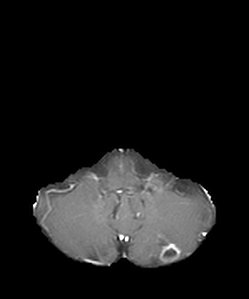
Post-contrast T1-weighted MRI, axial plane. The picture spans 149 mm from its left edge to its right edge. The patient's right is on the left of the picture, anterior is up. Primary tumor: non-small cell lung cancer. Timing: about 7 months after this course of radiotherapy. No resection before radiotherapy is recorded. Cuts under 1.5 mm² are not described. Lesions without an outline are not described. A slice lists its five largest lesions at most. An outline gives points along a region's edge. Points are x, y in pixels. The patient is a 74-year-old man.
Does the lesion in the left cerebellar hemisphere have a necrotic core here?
No necrotic core is outlined in it.
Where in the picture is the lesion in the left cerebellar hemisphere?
Outline 170,244 175,244 181,252 179,259 175,262 165,263 161,260 160,254 164,246.